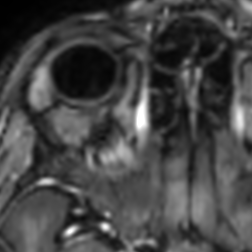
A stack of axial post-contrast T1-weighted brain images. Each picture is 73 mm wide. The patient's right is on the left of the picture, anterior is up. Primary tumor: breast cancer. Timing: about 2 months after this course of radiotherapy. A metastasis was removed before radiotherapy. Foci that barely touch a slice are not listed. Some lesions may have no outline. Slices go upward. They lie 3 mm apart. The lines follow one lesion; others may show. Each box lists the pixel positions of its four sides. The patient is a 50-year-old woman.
Slice 1: the lesion has no outline here.
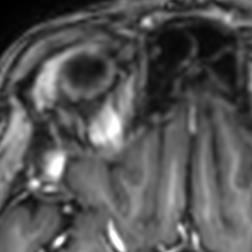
Slice 2: 4 mm, box left=185, top=117, right=196, bottom=132.
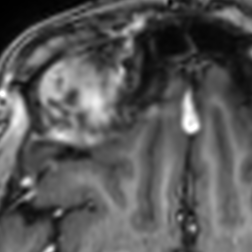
Slice 3: 10 × 8 mm, box left=174, top=107, right=203, bottom=141.
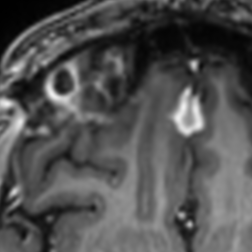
Slice 4: 16 × 11 mm, box left=168, top=85, right=206, bottom=141.
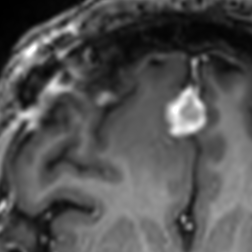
Slice 5: 16 × 15 mm, with a necrotic core, box left=161, top=85, right=210, bottom=137.
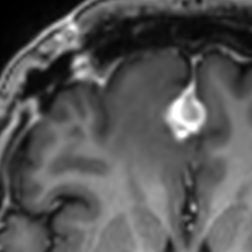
Slice 6: 18 × 15 mm, with a necrotic core, box left=161, top=83, right=210, bottom=144.
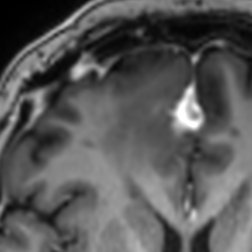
Slice 7: 16 × 14 mm, box left=164, top=83, right=210, bottom=137.
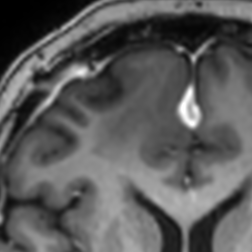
Slice 8: 13 × 10 mm, box left=174, top=85, right=206, bottom=130.
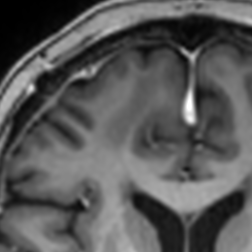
Slice 9: 10 × 6 mm, box left=181, top=92, right=199, bottom=126.
There is an enhancing lesion in the paramedian frontal region. It measures 18 × 15 mm in the axial plane and 22 mm in total height, with a volume of 2.3 mL. About 6% of the lesion is necrotic.